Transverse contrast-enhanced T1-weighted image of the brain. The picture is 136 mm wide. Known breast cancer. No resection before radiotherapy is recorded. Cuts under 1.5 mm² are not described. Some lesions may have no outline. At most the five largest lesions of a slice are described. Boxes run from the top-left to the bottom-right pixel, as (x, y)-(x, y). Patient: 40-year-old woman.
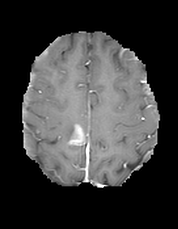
There is a metastatic lesion in the right frontoparietal region, measuring 19 × 13 mm. In the picture: box (68, 123)-(87, 147).